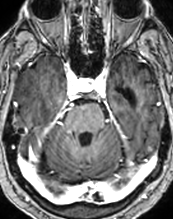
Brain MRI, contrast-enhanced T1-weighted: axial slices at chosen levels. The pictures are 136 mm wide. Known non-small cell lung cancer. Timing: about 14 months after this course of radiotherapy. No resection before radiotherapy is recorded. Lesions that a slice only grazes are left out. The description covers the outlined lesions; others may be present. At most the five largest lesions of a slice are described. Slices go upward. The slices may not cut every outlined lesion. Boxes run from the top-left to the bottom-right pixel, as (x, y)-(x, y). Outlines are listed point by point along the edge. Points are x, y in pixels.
Slice 1: Lesion near the tentorium on the right, 4 mm, (56, 193); enhancing nodule in the left temporal lobe, 6 × 4 mm, (150, 149).
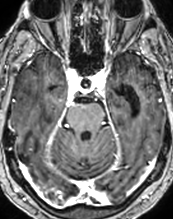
Slice 2: Ring-enhancing lesion in the right cerebral hemisphere, 28 × 13 mm, (52, 193); faint lesion in the left temporal lobe, 7 × 5 mm, (149, 150).
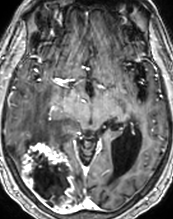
Slice 3: Ring-enhancing metastasis in the right cerebral hemisphere, 62 × 40 mm, (47, 173).
- Number of metastases: three; total tumor volume 53 mL.
- The largest by volume, 62 × 40 mm, is in the right cerebral hemisphere.